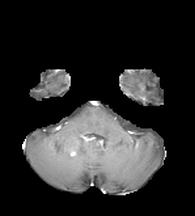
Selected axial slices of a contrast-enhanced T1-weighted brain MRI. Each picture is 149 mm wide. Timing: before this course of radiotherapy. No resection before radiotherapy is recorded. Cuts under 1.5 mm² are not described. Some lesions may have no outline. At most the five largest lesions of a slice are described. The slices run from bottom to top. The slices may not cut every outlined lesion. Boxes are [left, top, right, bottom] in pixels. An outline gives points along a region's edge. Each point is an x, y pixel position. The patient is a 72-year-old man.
Slice 1: Metastasis in the right cerebellar hemisphere, 7 × 6 mm, (72, 153).
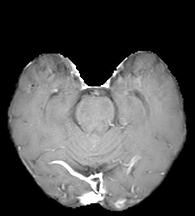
Slice 2: Enhancing metastasis in the left occipital lobe, 12 × 9 mm, (120, 202).
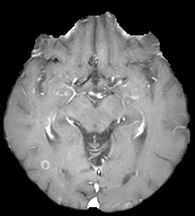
Slice 3: Faint lesion in the right temporo-occipital region, 9 × 8 mm, (45, 164).
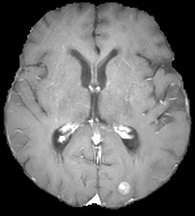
Slice 4: Enhancing nodule in the left parieto-occipital region, 11 × 10 mm, (124, 187).
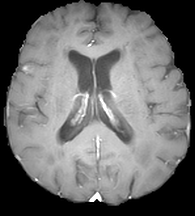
Slice 5: Lesion at the surface of the right frontal lobe, 8 × 6 mm, (25, 67).
The exam shows five outlined metastases, 2.2 mL in all. The largest by volume, 11 × 10 mm, is in the left parieto-occipital region. Supratentorial: four; infratentorial: one.